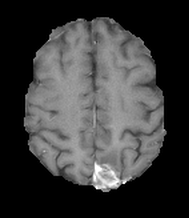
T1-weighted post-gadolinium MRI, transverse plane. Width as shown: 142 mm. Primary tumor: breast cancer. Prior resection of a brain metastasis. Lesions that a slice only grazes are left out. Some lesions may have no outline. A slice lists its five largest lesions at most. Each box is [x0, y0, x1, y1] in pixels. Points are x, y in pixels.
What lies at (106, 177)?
Enhancing tissue at the operated site in the left parieto-occipital region measures 30 × 22 mm. Its center does not enhance.
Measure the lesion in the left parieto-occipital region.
About 30 × 22 mm.
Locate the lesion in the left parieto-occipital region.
Box [92, 162, 131, 192].